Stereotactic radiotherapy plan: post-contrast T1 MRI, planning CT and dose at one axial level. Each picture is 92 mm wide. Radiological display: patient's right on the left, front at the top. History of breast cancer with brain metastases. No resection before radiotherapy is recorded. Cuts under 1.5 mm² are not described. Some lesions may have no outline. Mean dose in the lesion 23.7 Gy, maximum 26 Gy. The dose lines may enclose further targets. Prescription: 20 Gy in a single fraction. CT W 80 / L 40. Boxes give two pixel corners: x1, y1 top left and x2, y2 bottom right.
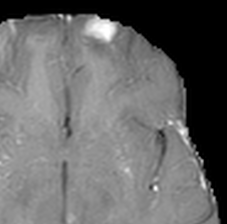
An enhancing lesion, 15 × 12 mm, lies in the left frontal lobe. Position: box x1=83 y1=17 x2=119 y2=44.
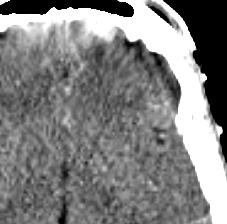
Planning CT at the same level.
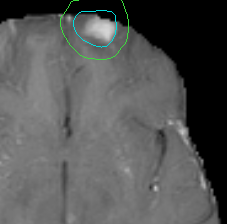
MRI with isodose lines: the cyan line is the prescription dose and the green line half of it.
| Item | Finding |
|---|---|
| Prescription line | encloses all or nearly all of the lesion on this slice |
| Covered by the prescription dose | 94% of the volume |